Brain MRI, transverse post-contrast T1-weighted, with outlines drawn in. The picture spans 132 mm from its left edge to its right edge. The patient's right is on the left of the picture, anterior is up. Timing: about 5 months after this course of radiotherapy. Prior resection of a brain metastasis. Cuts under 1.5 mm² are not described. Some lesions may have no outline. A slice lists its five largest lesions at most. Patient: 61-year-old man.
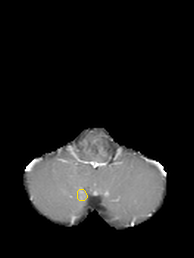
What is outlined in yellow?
A faint lesion, 8 × 7 mm, lies in the right medial cerebellum.